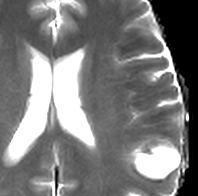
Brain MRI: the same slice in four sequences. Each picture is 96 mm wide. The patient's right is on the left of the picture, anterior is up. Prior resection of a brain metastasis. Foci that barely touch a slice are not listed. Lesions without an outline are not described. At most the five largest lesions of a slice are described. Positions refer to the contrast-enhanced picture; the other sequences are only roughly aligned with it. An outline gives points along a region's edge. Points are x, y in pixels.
T2-weighted image.
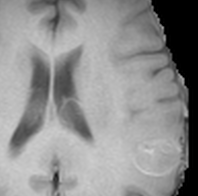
Unenhanced T1-weighted image.
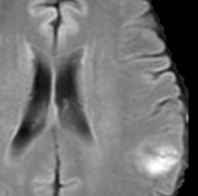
T2 FLAIR image.
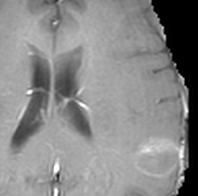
Post-contrast T1-weighted image.
There is outlined tissue at the operated site in the left parietal lobe, measuring 20 × 10 mm. Its enhancement is faint at this level. Location in the picture: outline 150,137 169,137 174,141 174,147 167,154 140,156 135,148.